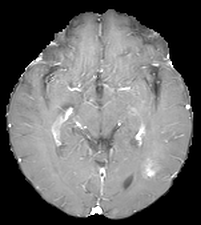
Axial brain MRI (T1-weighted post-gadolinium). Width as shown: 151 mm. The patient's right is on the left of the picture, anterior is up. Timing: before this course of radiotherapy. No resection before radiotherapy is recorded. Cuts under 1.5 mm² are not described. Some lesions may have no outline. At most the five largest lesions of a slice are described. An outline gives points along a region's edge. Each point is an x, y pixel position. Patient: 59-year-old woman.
In the left cerebral hemisphere there is a poorly enhancing lesion, 18 × 16 mm. In the picture: outline 147,158 157,160 163,166 158,174 151,179 145,180 141,175 140,165.